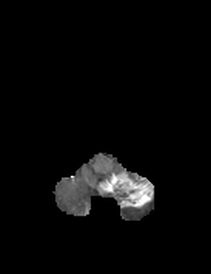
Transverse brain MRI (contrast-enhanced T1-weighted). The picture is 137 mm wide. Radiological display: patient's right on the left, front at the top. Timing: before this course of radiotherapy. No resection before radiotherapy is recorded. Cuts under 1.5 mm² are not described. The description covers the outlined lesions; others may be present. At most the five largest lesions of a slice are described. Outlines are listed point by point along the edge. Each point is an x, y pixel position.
In the left cerebellar hemisphere there is an enhancing lesion, 38 × 25 mm. Position: outline (113, 171) (127, 171) (135, 180) (148, 179) (154, 185) (154, 198) (141, 207) (124, 210) (113, 198) (103, 198) (97, 183).